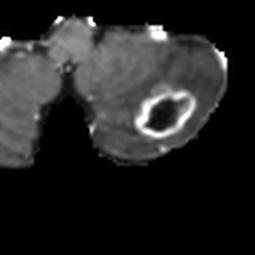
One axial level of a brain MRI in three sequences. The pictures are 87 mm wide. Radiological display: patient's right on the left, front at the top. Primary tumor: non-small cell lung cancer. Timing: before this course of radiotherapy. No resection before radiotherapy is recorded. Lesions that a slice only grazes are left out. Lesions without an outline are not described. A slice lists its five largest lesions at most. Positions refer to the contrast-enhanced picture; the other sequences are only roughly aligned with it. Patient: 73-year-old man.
Contrast-enhanced T1-weighted image.
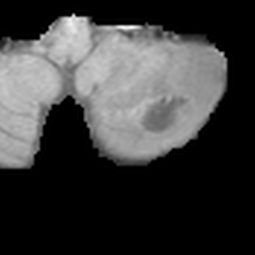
Pre-contrast T1-weighted image.
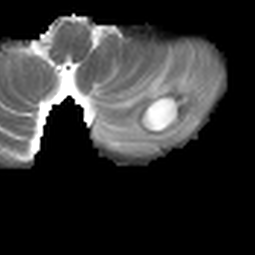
T2-weighted image.
Findings: An enhancing lesion, 24 × 18 mm, lies in the left cerebellar hemisphere. It enhances as a rim around a necrotic center. Bright T2/FLAIR signal (edema or treatment change) of 45 × 36 mm surrounds it.
Impression: Enhancing metastasis in the left cerebellar hemisphere.